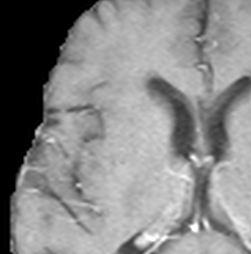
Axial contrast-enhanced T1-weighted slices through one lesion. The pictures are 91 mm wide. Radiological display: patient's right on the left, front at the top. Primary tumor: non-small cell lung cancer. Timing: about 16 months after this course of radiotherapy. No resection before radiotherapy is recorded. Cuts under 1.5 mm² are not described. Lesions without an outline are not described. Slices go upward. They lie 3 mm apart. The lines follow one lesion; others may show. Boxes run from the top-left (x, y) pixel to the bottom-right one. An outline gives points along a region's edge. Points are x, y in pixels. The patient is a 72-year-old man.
Slice 1: the lesion has no outline here.
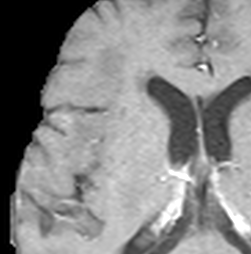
Slice 2: 8 × 5 mm, faint, outline 55,112 66,113 72,119 72,124 69,126 58,124 52,117.
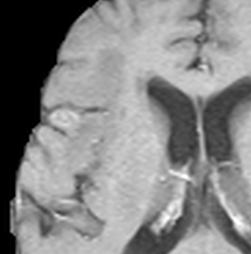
Slice 3: 10 × 8 mm, faint, outline 56,109 74,110 80,122 69,129 57,128 51,121 51,114.
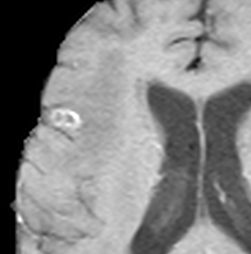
Slice 4: 13 × 9 mm, with a necrotic core, outline 53,109 75,109 82,116 81,126 77,129 57,128 49,120 49,112.
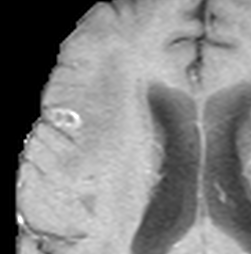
Slice 5: 14 × 8 mm, faint, outline 54,106 75,109 84,120 84,126 80,129 62,129 55,126 48,117 49,110.
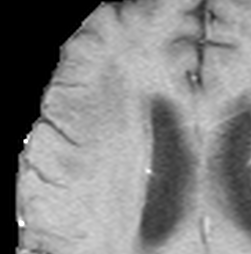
Slice 6: 4 mm, faint, box (71, 113) to (78, 123).
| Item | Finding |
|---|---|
| Lesion | enhancing metastasis in the right frontal lobe |
| Size | 14 × 8 mm axial, 14 mm high, 0.73 mL |
| Necrotic core | 12% |